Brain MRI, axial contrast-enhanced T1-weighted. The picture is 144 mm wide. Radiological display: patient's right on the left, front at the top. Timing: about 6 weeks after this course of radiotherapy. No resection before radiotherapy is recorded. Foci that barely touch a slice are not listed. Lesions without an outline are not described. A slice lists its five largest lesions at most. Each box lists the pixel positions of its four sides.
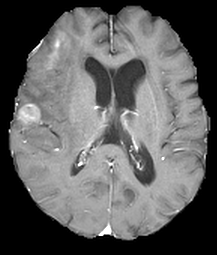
There is an enhancing mass in the right frontoparietal region, measuring 17 × 15 mm. Position: box left=16, top=103, right=41, bottom=125. A lesion in the right frontal lobe measures 34 × 21 mm. It is faint on this slice. In the picture: box left=28, top=25, right=71, bottom=72. A lesion, 11 × 9 mm, lies in the left parieto-occipital region. In the picture: box left=123, top=188, right=137, bottom=203.